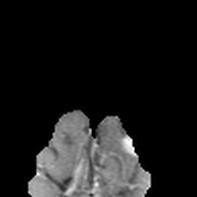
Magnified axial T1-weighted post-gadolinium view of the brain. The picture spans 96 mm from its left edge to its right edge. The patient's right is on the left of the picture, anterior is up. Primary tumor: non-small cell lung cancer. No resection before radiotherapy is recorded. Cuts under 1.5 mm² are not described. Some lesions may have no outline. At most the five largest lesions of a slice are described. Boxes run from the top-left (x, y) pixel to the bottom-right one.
- In the left frontal region there is a poorly enhancing lesion, 10 × 7 mm. In the picture: box (122, 136) to (136, 155).